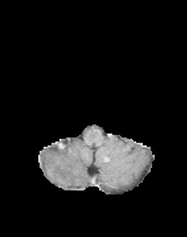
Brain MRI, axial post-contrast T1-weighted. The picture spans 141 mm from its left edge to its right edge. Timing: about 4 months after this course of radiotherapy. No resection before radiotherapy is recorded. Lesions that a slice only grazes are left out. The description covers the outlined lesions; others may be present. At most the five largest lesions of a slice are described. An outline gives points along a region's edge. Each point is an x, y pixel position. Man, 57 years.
Findings: There is a lesion in the left medial cerebellum, measuring 6 × 5 mm. It barely stands out from the surrounding brain here. Position: outline 105,157 110,158 108,163 104,163.
Impression: Poorly enhancing lesion in the left medial cerebellum.